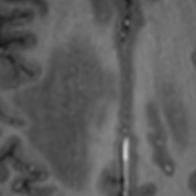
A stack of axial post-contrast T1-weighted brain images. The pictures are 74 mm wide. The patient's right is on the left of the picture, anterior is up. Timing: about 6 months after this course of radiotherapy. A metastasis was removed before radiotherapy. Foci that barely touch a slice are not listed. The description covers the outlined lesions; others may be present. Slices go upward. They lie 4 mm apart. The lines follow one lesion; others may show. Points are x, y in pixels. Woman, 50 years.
Slice 1: the lesion has no outline here.
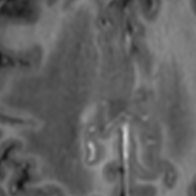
Slice 2: 5 mm, faint, (87, 114).
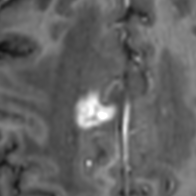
Slice 3: 16 × 13 mm, (90, 111).
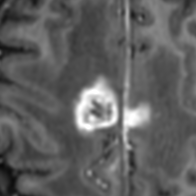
Slice 4: 30 × 23 mm in two parts, with a non-enhancing core, parts at (96, 108) and (133, 117).
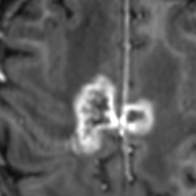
Slice 5: 36 × 28 mm, with a non-enhancing core, (94, 106).
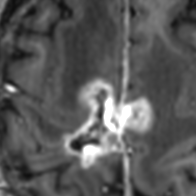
Slice 6: 38 × 31 mm, with a non-enhancing core, (102, 133).
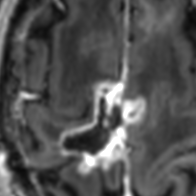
Slice 7: 40 × 28 mm, with a non-enhancing core, (101, 143).
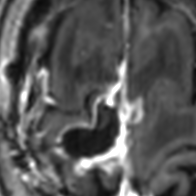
Slice 8: 44 × 30 mm, with a non-enhancing core, (104, 142).
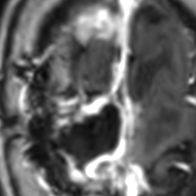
Slice 9: 43 × 28 mm, with a non-enhancing core, (96, 139).
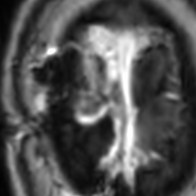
Slice 10: 25 × 17 mm, faint, (116, 111).
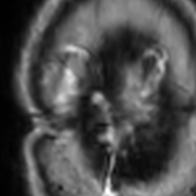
Slice 11: the lesion has no outline here.
There is enhancing tissue at the operated site in the right frontoparietal region. Overall size: 44 × 30 mm axially, 35 mm craniocaudally; volume 16 mL.